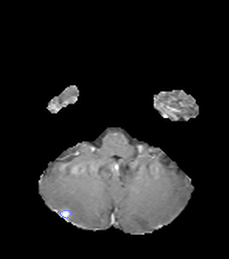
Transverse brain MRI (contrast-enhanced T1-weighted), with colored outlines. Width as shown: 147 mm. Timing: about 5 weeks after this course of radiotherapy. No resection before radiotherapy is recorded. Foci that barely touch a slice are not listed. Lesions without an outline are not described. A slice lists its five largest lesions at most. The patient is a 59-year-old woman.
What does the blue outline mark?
There is an enhancing lesion in the right cerebellar hemisphere, measuring 6 × 5 mm.